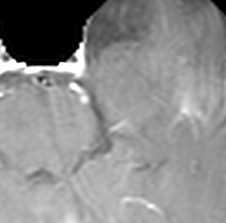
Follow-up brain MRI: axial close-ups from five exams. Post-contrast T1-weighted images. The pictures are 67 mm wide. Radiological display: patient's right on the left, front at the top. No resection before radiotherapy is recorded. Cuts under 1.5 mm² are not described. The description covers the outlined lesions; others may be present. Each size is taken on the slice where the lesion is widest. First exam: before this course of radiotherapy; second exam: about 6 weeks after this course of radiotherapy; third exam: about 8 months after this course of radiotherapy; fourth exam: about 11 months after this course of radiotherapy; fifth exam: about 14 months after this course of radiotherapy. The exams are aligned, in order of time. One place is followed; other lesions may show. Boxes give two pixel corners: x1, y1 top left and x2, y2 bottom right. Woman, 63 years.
First exam: no lesion outlined at this place.
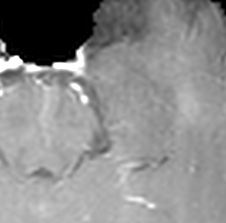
Second exam: no lesion outlined at this place.
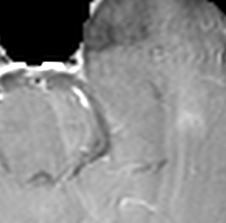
Third exam: no lesion outlined at this place.
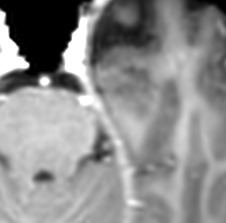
Fourth exam: no lesion outlined at this place.
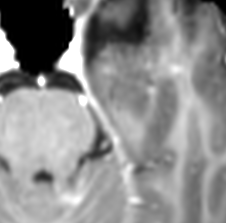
Fifth exam: 4 mm, 0.04 mL, box x1=167 y1=63 x2=181 y2=76.
- The images follow a lesion in the left temporal lobe.
- On the second exam, it has no outline yet.
- On the third exam, it has no outline yet.
- On the fourth exam, it has no outline yet.
- On the fifth exam, it is new, measuring 4 mm.